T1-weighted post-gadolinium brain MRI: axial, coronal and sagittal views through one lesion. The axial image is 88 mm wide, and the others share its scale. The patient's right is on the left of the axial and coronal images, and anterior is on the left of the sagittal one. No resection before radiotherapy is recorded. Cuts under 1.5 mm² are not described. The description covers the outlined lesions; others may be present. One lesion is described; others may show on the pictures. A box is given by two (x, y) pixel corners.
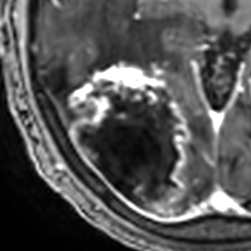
Axial: 60 × 41 mm, box (67, 62)-(193, 221).
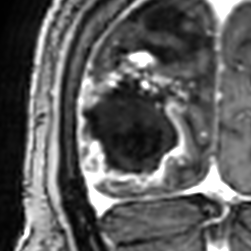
Coronal: 51 × 44 mm in two parts, parts at box (76, 50)-(192, 192) and box (190, 82)-(194, 86).
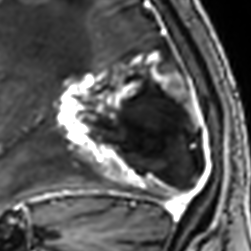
Sagittal: 60 × 48 mm, box (53, 50)-(210, 196).
- The images show a ring-enhancing metastasis in the right cerebral hemisphere.
- Overall size: 60 × 41 mm axially, 51 mm craniocaudally; volume 53 mL.
- About 43% of the lesion is necrotic.